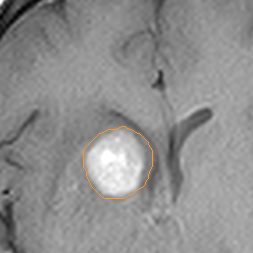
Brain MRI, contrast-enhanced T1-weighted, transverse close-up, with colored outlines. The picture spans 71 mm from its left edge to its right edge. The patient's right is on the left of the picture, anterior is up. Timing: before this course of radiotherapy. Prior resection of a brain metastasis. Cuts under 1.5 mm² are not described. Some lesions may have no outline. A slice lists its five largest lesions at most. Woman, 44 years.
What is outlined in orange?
A metastasis in the right cerebral hemisphere measures 21 × 20 mm.